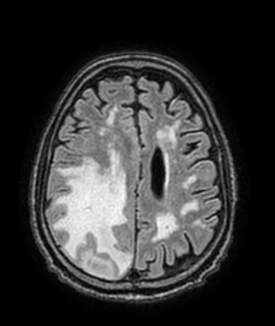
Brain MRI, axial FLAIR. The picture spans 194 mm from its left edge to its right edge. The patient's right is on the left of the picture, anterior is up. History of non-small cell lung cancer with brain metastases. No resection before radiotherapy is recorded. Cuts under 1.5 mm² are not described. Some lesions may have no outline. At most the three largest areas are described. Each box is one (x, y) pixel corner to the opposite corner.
Edema of 87 × 63 mm is seen at this level, with no outlined lesion in it. Extent of the bright signal: box (53, 160) to (132, 277).